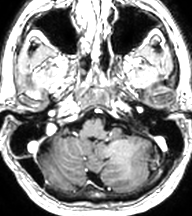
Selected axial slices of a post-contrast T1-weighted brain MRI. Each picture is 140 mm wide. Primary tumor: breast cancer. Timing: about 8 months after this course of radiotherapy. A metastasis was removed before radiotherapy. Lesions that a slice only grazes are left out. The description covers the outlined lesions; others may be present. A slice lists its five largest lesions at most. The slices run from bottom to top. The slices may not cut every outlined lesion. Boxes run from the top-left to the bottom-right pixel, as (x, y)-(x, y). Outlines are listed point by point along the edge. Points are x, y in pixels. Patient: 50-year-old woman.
Slice 1: Outlined tissue at the site of surgery at the surface of the right cerebellar hemisphere, 8 × 4 mm, box (48, 151)-(55, 159).
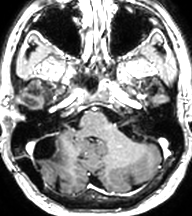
Slice 2: Outlined tissue at the site of surgery at the surface of the right cerebellar hemisphere, 5 × 4 mm, box (39, 163)-(44, 170); outlined tissue at the operated site at the surface of the right cerebellar hemisphere, 7 × 4 mm, box (57, 136)-(63, 144).
Outlined tissue at the operated site at the surface of the right cerebellar hemisphere measures 7 × 3 mm.